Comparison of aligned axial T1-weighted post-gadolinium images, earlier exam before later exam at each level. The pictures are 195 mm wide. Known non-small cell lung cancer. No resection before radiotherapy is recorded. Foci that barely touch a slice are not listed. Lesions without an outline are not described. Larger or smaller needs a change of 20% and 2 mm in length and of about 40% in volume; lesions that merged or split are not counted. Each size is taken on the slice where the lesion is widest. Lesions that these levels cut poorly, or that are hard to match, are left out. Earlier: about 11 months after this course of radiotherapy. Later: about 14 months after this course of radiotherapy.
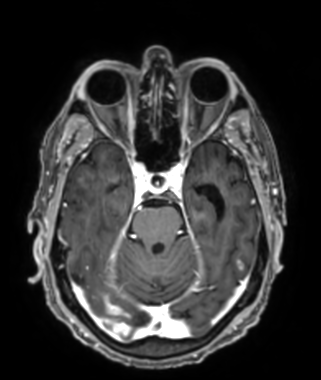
Level 1, earlier: lesion in the left temporal lobe, 9 mm.
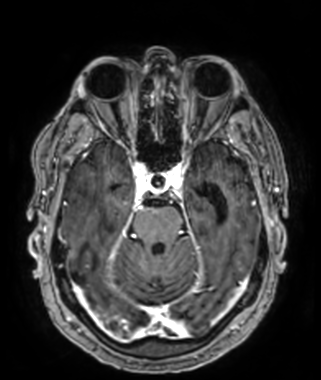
Level 1, later: the lesion in the left temporal lobe measures 7 mm, previously 9 mm (volume 0.17 to 0.09 mL).
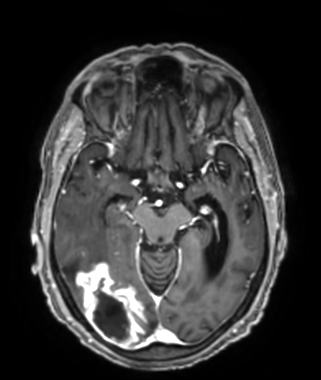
Level 2, earlier: lesion in the right cerebral hemisphere, 58 mm.
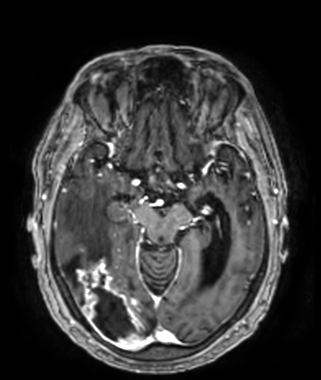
Level 2, later: the lesion in the right cerebral hemisphere has a volume of 53 mL, previously 52 mL.
Outlined metastases on the whole exam: two earlier, three now. Their volume is 53 mL, previously 52 mL.